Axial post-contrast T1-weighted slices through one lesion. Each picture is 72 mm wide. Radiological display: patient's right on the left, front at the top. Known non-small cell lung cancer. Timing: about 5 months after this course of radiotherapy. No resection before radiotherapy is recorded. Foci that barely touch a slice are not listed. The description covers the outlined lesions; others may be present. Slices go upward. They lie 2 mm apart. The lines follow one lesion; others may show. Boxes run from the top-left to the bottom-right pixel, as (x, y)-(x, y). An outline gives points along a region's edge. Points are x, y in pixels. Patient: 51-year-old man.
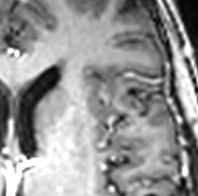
Slice 1: the lesion has no outline here.
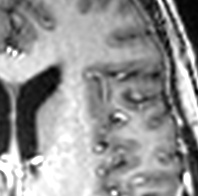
Slice 2: 3 mm, box (134, 93)-(141, 101).
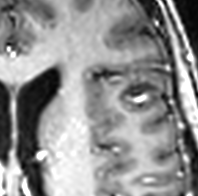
Slice 3: 8 × 4 mm, outline (142, 93) (147, 93) (148, 99) (140, 104) (126, 100) (128, 95) (136, 98).
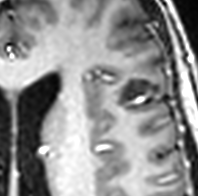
Slice 4: 4 mm, box (135, 95)-(145, 104).
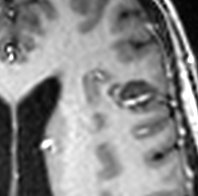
Slice 5: 9 × 4 mm, outline (144, 94) (148, 94) (149, 99) (139, 106) (125, 103) (129, 98) (136, 98).
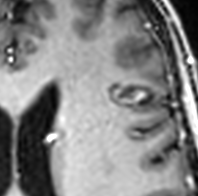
Slice 6: 6 × 4 mm, outline (140, 90) (144, 90) (147, 95) (141, 101) (133, 101) (132, 98).
There is a metastasis in the left frontal lobe. Overall size: 9 × 4 mm axially, 9 mm craniocaudally; volume 0.14 mL.